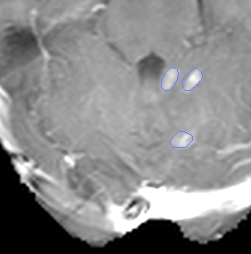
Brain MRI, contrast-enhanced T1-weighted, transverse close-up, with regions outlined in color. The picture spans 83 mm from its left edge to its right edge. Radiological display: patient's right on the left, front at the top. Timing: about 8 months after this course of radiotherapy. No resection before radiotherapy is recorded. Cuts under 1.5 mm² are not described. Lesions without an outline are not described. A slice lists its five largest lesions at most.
Blue: tumor.
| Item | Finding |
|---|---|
| Lesion 1 | enhancing lesion in the left posterior fossa, 8 × 5 mm |
| Lesion 2 | enhancing nodule in the left cerebellar hemisphere, 8 × 6 mm |
| Lesion 3 | metastasis in the left cerebellar hemisphere, 8 × 5 mm |